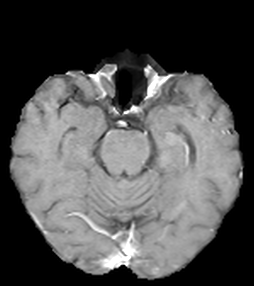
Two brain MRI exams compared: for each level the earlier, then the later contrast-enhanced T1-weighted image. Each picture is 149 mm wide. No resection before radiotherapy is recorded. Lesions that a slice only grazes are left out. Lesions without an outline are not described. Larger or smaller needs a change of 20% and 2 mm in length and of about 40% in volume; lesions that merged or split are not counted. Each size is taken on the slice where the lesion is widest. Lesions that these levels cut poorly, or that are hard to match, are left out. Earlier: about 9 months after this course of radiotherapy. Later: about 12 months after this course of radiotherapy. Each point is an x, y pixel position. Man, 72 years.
Level 1, earlier: lesion in the left occipital lobe, 6 mm, faint, (154, 269).
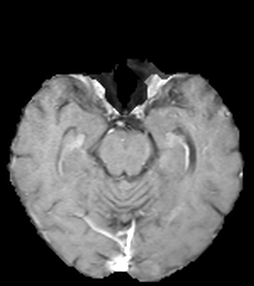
Level 1, later: the lesion in the left occipital lobe is about the same size (6 and 7 mm), (155, 270).
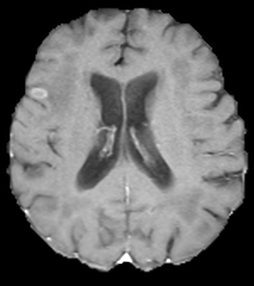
Level 2, earlier: lesion in the right frontal lobe, 11 mm, (35, 92).
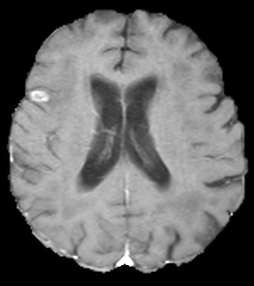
Level 2, later: the lesion in the right frontal lobe measures 12 mm, previously 11 mm (volume 0.61 to 0.74 mL), (38, 96).
{"outlined metastases": "2 earlier, 2 later", "their volume": "0.74 to 0.88 mL", "changes": "one stable"}